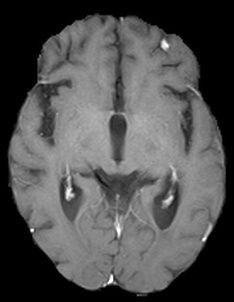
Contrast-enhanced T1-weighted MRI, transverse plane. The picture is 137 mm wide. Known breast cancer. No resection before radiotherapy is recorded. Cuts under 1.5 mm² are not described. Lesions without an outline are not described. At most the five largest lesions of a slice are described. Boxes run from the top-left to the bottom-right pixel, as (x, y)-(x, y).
There is an enhancing lesion at the surface of the left frontal lobe, measuring 7 × 5 mm. In the picture: box (161, 39)-(169, 51).